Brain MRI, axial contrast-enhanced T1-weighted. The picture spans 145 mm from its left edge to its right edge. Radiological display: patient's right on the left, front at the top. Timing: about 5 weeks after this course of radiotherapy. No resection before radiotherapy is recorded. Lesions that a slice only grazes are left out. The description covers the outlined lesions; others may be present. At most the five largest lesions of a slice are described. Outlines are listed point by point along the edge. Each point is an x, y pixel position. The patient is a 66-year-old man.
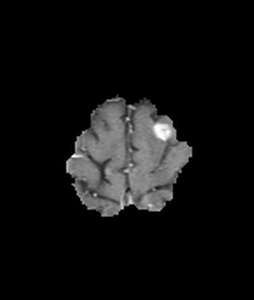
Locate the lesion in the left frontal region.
Outline 154,121 169,124 174,136 166,142 159,141 149,130.
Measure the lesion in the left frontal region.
About 14 × 11 mm.